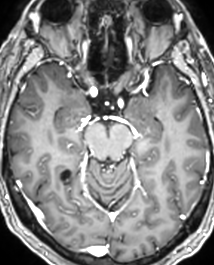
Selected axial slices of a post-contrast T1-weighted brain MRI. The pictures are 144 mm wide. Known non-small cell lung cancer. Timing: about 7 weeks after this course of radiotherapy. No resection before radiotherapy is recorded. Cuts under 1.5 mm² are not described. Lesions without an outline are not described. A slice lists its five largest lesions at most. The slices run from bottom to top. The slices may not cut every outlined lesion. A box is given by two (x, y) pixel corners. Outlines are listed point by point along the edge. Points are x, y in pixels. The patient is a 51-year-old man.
Slice 1: Faint lesion in the right cerebral hemisphere, 2 mm, box (66, 179)-(69, 182).
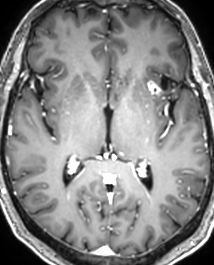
Slice 2: Metastasis in the left subinsular region, 12 × 8 mm.
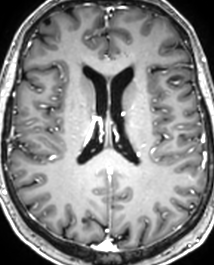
Slice 3: Metastasis in the left frontal lobe, 6 × 3 mm.
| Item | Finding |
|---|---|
| Metastases | 3, total 0.58 mL |
| Largest by volume | 12 × 8 mm in the left subinsular region |